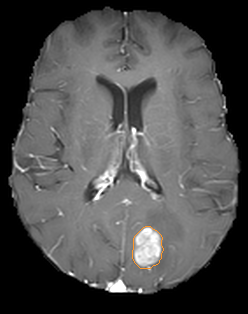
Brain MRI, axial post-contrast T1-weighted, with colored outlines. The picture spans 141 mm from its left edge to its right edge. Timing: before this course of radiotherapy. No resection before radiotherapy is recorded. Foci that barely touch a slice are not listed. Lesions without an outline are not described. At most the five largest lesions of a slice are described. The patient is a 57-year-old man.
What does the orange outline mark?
A metastasis in the left parieto-occipital region measures 24 × 18 mm.